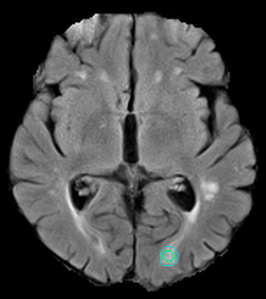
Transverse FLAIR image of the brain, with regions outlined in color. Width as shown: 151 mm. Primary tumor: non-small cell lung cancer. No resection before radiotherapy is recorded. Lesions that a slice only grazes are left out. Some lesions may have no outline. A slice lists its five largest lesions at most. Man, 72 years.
Green: tumor; cyan: FLAIR-bright signal (edema or treatment change).
There is a metastasis in the left parieto-occipital region, measuring 7 × 6 mm. Surrounding edema measures 11 × 10 mm on this slice.